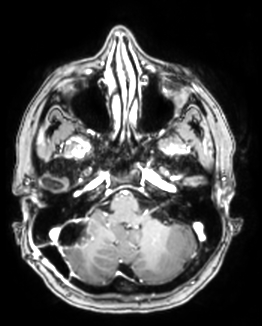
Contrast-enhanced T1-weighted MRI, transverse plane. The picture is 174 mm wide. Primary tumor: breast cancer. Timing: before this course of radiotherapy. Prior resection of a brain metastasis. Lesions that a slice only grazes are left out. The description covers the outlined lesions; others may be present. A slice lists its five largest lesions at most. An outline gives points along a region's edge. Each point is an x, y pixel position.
There is outlined tissue at the operated site over the right cerebellar hemisphere, measuring 25 mm long and up to 4 mm thick. Its enhancement is faint at this level. Position: outline (88, 221) (92, 221) (93, 222) (93, 228) (91, 230) (91, 231) (95, 236) (93, 242) (85, 249) (76, 249) (75, 248) (66, 249) (65, 246) (70, 247) (75, 244) (79, 244) (81, 246) (82, 246) (87, 242) (87, 240) (90, 238) (89, 236) (85, 233) (85, 229) (88, 225).